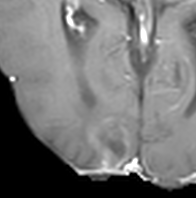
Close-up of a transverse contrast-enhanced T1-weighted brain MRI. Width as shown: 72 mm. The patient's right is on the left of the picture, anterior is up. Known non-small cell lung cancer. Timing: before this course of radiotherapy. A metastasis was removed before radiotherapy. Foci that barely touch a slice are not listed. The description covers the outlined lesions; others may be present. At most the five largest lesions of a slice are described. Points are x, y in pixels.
There is outlined tissue at the operated site in the right occipital lobe, measuring 20 × 18 mm. Its center does not enhance. Position: (112, 141).